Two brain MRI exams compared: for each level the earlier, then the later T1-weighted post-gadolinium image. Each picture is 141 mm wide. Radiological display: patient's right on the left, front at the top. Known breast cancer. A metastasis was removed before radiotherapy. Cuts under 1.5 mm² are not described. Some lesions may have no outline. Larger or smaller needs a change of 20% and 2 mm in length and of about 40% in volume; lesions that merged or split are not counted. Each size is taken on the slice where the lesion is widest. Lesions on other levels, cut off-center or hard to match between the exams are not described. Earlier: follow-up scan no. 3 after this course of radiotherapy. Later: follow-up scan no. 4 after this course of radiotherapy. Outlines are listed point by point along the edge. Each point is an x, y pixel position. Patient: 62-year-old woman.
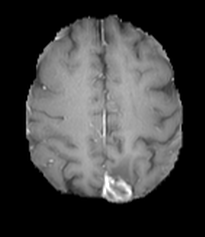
Level 1, earlier: enhancing tissue at the site of surgery in the left parieto-occipital region, 26 mm, outline 105,173 110,177 120,177 132,186 129,202 111,203 103,197.
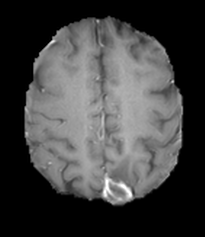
Level 1, later: the enhancing tissue at the operated site in the left parieto-occipital region measures 26 mm against 26 mm before (volume 4.2 to 5.1 mL), outline 107,173 114,181 117,183 123,180 132,189 134,197 130,202 122,202 112,205 101,195 103,190 104,175.
- Outlined metastases on the whole exam apart from tissue at the site of surgery: none earlier, none now.
- Their total volume went from 0 to 0 mL.